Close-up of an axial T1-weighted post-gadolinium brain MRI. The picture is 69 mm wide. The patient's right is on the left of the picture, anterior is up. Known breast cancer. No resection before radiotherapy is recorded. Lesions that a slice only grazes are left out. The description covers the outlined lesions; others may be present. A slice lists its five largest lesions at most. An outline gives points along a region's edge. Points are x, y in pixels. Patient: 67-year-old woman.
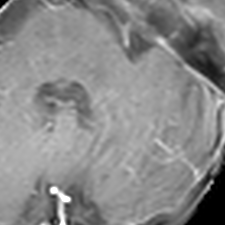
Findings: A faint lesion in the medial cerebellum, mostly on the left measures 30 × 16 mm. Location in the picture: outline (109, 125) (122, 126) (126, 137) (110, 154) (106, 171) (97, 180) (87, 185) (61, 185) (36, 169) (31, 159) (32, 146) (65, 151).
Impression: Poorly enhancing lesion in the medial cerebellum, mostly on the left.